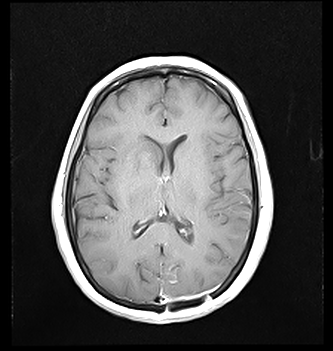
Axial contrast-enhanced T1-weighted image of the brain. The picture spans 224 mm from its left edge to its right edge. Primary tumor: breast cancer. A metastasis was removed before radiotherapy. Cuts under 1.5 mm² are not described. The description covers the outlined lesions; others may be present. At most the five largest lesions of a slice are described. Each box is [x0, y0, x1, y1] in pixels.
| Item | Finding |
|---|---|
| Lesion 1 | poorly enhancing lesion in the right cerebral hemisphere, 15 × 13 mm; box [138, 150, 157, 169] |